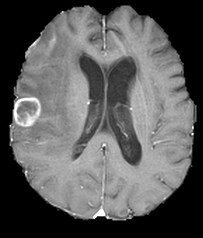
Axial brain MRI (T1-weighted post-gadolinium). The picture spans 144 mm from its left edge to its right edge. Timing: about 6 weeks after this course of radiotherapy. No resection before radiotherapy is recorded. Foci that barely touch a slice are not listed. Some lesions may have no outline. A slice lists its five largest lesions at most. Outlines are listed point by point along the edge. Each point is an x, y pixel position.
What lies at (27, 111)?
An enhancing lesion in the right frontoparietal region measures 25 × 20 mm. A necrotic, non-enhancing core lies within it.
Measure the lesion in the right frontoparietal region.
About 25 × 20 mm.
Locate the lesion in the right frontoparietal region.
Outline 30,97 39,98 42,105 41,117 31,127 20,128 12,120 14,105 19,99.